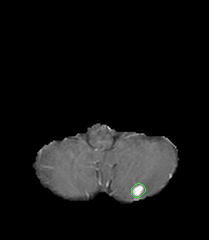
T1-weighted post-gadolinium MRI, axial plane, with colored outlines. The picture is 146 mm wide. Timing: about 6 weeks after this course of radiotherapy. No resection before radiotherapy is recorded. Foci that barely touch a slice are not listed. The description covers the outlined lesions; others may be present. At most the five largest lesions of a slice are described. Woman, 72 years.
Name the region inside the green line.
An enhancing lesion in the left cerebellar hemisphere measures 10 × 8 mm.